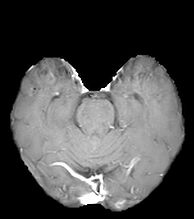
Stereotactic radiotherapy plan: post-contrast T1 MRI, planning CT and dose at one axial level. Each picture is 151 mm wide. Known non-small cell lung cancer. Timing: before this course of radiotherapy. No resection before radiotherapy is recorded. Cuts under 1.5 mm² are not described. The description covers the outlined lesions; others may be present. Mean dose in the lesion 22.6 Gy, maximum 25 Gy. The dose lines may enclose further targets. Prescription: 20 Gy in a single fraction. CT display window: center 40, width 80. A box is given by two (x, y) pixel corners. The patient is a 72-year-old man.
An enhancing nodule, 11 × 9 mm, lies in the left occipital lobe. Location in the picture: box (114, 199)-(126, 210).
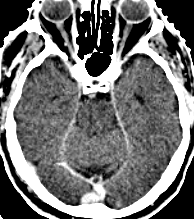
Planning CT at the same level.
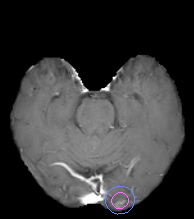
MRI with isodose lines: the magenta line is the prescription dose and the blue line half of it.
Findings: The prescription line encloses part of the lesion on this slice. The prescription dose covers 82% of the lesion's volume. The half-dose line encloses 23 × 22 mm on this slice.